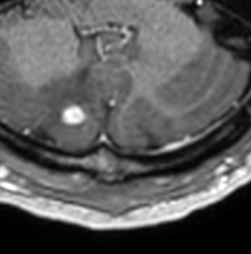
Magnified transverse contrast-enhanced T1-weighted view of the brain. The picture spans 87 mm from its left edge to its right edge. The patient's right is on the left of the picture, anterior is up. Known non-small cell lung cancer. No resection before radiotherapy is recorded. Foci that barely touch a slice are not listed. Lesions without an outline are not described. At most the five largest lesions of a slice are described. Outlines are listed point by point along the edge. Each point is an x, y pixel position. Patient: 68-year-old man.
An enhancing nodule, 9 × 8 mm, lies in the right cerebellar hemisphere. Location in the picture: outline 66,106 82,106 87,118 79,126 69,126 62,121 62,111.